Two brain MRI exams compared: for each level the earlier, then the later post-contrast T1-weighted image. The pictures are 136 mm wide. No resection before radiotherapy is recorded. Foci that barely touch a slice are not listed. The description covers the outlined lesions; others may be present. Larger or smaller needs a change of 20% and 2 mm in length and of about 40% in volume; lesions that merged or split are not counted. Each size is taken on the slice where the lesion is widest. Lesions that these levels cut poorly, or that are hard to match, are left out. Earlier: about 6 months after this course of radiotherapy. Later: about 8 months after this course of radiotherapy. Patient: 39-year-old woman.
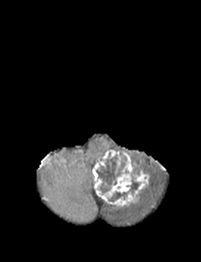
Level 1, earlier: lesion in the left cerebellar hemisphere, 42 mm.
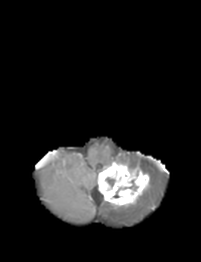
Level 1, later: the lesion in the left cerebellar hemisphere measures 39 mm against 42 mm before (volume 25 to 18 mL).
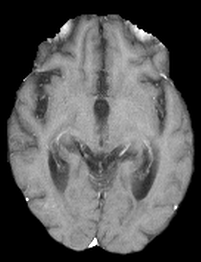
Level 2, earlier: lesion at the surface of the left frontal lobe, 9 mm.
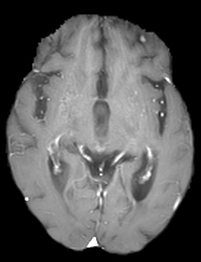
Level 2, later: the lesion at the surface of the left frontal lobe measures 7 mm, previously 9 mm (volume 0.18 to 0.12 mL).
Findings: Outlined metastases on the whole exam: two earlier, two now. Their total volume went from 25 to 18 mL.